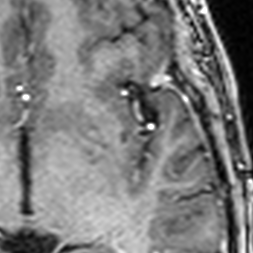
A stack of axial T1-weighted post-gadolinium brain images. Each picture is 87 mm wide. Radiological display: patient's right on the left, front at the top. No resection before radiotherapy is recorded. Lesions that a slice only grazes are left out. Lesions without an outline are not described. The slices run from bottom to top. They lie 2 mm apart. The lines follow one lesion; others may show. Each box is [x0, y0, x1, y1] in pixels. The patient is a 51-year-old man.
Slice 1: the lesion has no outline here.
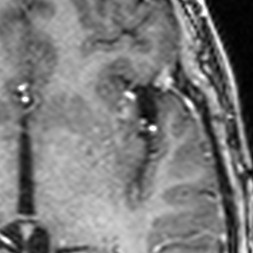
Slice 2: 10 × 7 mm in two parts, parts at box [118, 101, 133, 118] and box [124, 92, 136, 101].
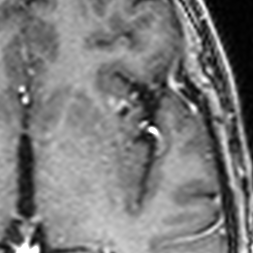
Slice 3: 12 × 7 mm, with a necrotic core, box [107, 96, 139, 120].
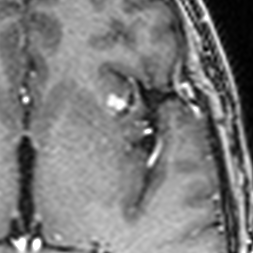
Slice 4: 10 × 8 mm, with a necrotic core, box [106, 95, 133, 118].
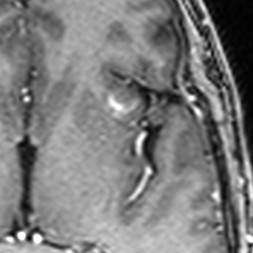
Slice 5: 11 × 7 mm, box [109, 96, 139, 118].
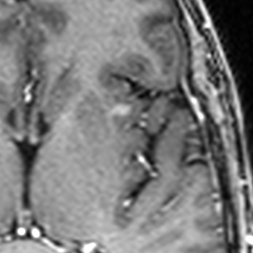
Slice 6: 6 × 4 mm, box [112, 103, 130, 115].
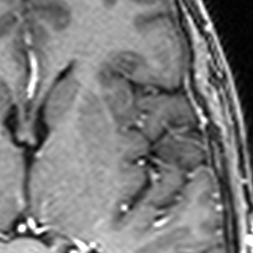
Slice 7: the lesion has no outline here.
Findings: The images show a metastatic lesion in the left subinsular region. Overall size: 12 × 7 mm axially, 11 mm craniocaudally; volume 0.40 mL. About 13% of the lesion is necrotic.